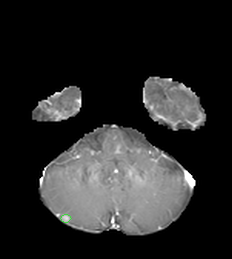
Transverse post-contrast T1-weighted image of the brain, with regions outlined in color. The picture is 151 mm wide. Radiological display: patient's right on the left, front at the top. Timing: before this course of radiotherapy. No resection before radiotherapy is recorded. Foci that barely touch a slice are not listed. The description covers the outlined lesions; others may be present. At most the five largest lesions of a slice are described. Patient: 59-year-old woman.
Green: tumor.
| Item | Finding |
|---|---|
| Lesion 1 | enhancing nodule at the surface of the right cerebellar hemisphere, 6 × 4 mm |